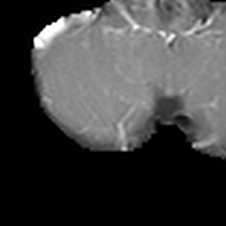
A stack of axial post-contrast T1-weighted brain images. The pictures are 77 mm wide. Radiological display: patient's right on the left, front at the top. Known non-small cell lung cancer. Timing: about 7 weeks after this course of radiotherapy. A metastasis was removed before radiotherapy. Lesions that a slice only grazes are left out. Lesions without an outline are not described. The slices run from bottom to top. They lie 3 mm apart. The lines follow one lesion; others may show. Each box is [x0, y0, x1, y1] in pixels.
Slice 1: the lesion has no outline here.
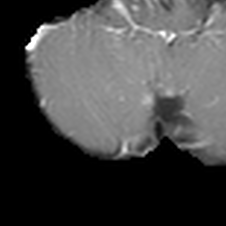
Slice 2: 6 × 6 mm, faint, box [139, 92, 154, 107].
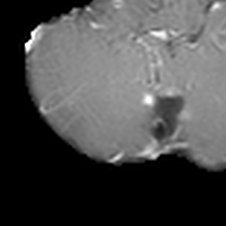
Slice 3: 6 × 5 mm, box [142, 92, 154, 106].
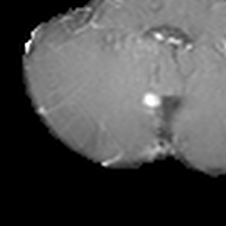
Slice 4: 7 × 5 mm, box [142, 92, 160, 107].
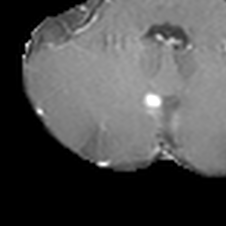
Slice 5: 8 × 7 mm, box [142, 92, 163, 113].
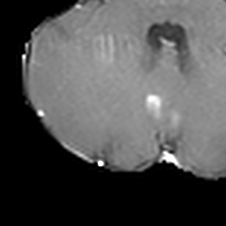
Slice 6: 10 × 7 mm, box [145, 92, 163, 119].
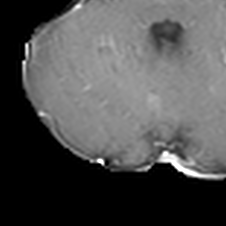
Slice 7: 6 × 5 mm, faint, box [145, 95, 160, 107].
The images show an enhancing nodule in the right medial cerebellum. It measures 10 × 7 mm in the axial plane and 17 mm in total height, with a volume of 0.47 mL.